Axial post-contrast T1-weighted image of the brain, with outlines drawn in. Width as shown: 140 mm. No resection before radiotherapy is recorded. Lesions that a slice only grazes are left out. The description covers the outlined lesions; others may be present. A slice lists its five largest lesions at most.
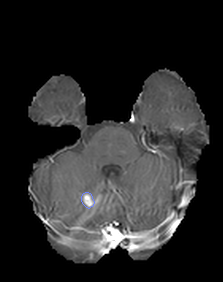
Blue: tumor.
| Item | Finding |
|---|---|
| Lesion 1 | enhancing nodule in the right cerebellar hemisphere, 10 × 7 mm |